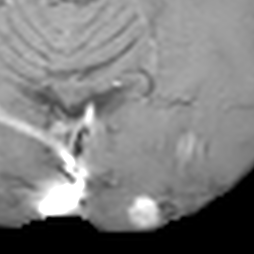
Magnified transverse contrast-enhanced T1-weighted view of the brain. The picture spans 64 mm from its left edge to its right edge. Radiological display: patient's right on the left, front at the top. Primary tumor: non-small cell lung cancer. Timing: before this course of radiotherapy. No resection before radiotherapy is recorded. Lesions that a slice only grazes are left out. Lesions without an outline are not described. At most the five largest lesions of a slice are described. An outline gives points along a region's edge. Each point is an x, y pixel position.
Findings: In the left occipital lobe there is an enhancing nodule, 10 × 10 mm. Position: outline 136,191 150,191 162,203 162,218 147,233 137,231 120,214.
Impression: Enhancing lesion in the left occipital lobe.